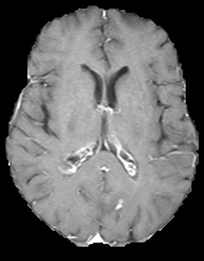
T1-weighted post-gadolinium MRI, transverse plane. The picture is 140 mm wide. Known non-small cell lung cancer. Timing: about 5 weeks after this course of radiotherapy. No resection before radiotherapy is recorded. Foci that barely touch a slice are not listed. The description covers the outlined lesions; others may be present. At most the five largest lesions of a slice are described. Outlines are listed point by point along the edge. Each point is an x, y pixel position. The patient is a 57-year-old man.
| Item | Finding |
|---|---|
| Lesion 1 | enhancing nodule in the left parieto-occipital region, 10 × 5 mm; outline 121,197 123,199 123,208 116,211 115,207 117,204 117,200 |